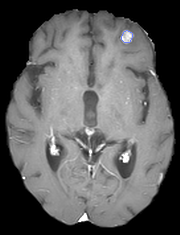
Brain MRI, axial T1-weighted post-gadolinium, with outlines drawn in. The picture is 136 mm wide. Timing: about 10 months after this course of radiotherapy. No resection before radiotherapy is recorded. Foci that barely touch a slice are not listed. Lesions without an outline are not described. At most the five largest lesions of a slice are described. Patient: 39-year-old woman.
Blue: tumor.
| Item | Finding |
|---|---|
| Lesion 1 | enhancing metastasis at the surface of the left frontal lobe, 9 × 8 mm |